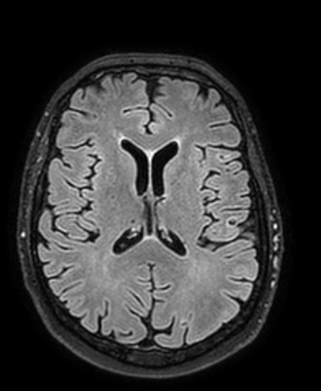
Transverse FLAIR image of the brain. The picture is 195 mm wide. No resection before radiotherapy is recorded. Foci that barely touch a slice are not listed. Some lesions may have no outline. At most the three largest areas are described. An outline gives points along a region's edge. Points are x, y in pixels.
An area of bright signal 15 × 7 mm across, edema or treatment change, touches no outlined lesion on this slice. Extent of the bright signal: outline 194,156 200,156 200,160 199,161 200,166 201,167 203,167 204,166 208,169 207,176 204,179 201,179 200,178 195,168 194,161 193,160 190,160 190,158 192,159. Edema of 11 × 6 mm is seen at this level, with no outlined lesion in it. Extent of the bright signal: outline 220,153 221,154 231,153 232,159 224,163 218,163 215,160 215,155.